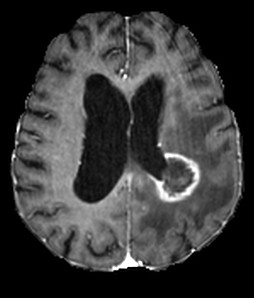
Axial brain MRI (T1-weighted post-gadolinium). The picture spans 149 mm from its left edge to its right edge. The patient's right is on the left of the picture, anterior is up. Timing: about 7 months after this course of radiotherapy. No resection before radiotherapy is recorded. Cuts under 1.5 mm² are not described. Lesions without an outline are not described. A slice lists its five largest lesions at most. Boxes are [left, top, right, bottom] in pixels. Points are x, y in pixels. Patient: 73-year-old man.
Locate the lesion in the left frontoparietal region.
Box [148, 153, 201, 204].
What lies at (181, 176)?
In the left frontoparietal region there is a ring-enhancing metastasis, 32 × 29 mm. It enhances as a rim around a necrotic center.